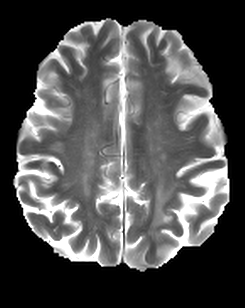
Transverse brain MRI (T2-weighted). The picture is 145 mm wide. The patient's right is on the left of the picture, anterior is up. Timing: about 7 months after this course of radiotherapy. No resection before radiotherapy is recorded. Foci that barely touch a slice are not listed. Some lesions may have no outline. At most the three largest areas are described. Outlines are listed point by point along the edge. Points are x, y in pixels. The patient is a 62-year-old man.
{"edema 1": "30 × 18 mm in the left parietal lobe; outline 157,189 160,189 163,193 167,189 172,189 174,192 172,200 167,204 164,215 164,218 166,220 170,219 173,215 174,223 172,226 162,226 153,236 150,236 148,234 148,228 153,221 153,207 155,204 155,191"}